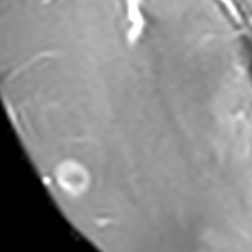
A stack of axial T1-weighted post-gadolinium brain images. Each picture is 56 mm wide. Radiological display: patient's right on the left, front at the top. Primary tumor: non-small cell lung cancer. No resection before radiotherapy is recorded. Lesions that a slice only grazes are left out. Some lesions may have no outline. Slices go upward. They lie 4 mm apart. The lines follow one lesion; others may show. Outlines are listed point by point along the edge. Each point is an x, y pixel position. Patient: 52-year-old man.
Slice 1: the lesion has no outline here.
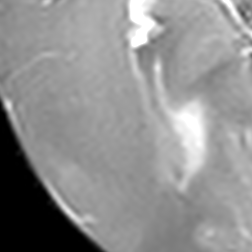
Slice 2: 32 × 13 mm, outline 140,52 149,52 164,63 165,84 172,96 185,104 203,97 210,106 210,151 200,177 185,187 175,185 173,174 178,157 173,128 163,117 151,113 142,91 137,65.
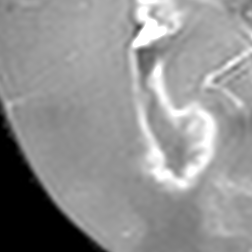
Slice 3: 30 × 20 mm, with a necrotic core, outline 161,63 173,101 201,101 223,122 218,154 180,196 165,195 142,167 129,90.
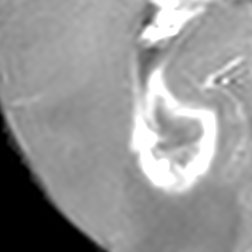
Slice 4: 30 × 21 mm, with a necrotic core, outline 155,63 187,104 220,118 219,150 185,197 162,197 132,167 127,114.
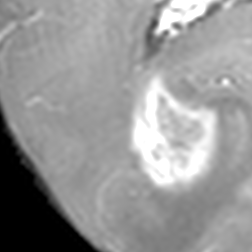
Slice 5: 26 × 22 mm, with a necrotic core, outline 149,78 167,78 186,105 219,116 219,154 190,192 157,192 132,167 129,111.
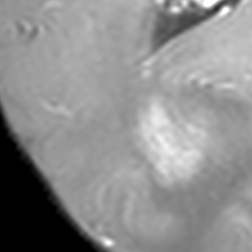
Slice 6: 20 × 14 mm, outline 146,98 167,106 200,130 200,163 177,182 160,177 138,150 139,115.
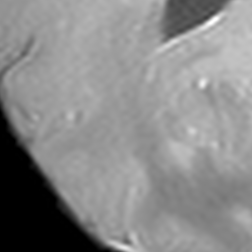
Slice 7: the lesion has no outline here.
Findings: The images show an enhancing mass in the right parieto-occipital region. It measures 32 × 13 mm in the axial plane and 22 mm in total height, with a volume of 6.0 mL. The non-enhancing core makes up 14% of its volume.